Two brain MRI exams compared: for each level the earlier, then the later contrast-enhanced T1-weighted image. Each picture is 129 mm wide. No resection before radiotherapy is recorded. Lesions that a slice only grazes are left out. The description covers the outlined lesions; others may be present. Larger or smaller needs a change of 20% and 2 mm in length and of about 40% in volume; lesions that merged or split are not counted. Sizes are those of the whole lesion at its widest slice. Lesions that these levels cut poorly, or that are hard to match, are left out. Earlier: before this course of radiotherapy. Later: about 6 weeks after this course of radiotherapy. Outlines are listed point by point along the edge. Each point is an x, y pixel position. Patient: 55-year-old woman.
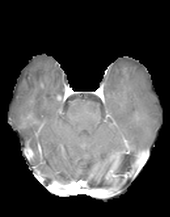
Level 1, earlier: lesion in the right temporal lobe, 6 mm, outline (58, 93) (62, 96) (61, 101) (55, 99).
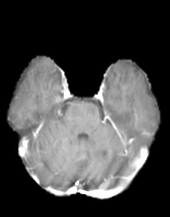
Level 1, later: the lesion in the right temporal lobe measures 6 mm against 6 mm before (volume 0.09 to 0.16 mL), outline (57, 96) (60, 97) (60, 102) (55, 102) (55, 97).
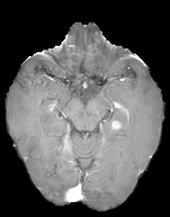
Level 2, earlier: lesion in the left temporal lobe, 10 mm.
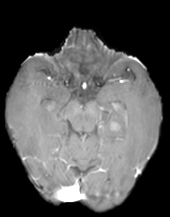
Level 2, later: the lesion in the left temporal lobe shows no clear change in size (10 mm, previously 10 mm).
{"outlined metastases": "2 earlier, 2 later", "their volume": "0.66 to 0.73 mL", "changes": "one stable"}